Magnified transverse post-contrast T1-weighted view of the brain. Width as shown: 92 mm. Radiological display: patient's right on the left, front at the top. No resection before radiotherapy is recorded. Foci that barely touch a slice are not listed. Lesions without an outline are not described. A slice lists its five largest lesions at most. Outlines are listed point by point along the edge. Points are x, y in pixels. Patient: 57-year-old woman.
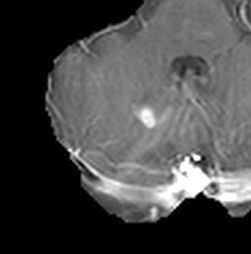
- There is an enhancing metastasis in the right cerebellar hemisphere, measuring 9 × 7 mm. Location in the picture: outline 146,105 155,110 157,120 157,126 150,130 136,115.